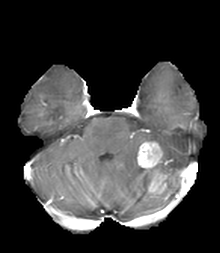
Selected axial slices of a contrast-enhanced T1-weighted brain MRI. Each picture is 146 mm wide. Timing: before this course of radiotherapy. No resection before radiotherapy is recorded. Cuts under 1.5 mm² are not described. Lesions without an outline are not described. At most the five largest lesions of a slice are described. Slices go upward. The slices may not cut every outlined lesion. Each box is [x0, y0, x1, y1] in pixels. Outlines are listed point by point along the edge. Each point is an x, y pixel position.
Slice 1: Metastasis in the left cerebellar hemisphere, 23 × 19 mm, outline 149,140 160,141 165,149 165,159 150,171 144,171 137,167 136,155 139,145; enhancing lesion in the left cerebellar hemisphere, 18 × 13 mm, outline 160,172 166,172 171,179 169,190 162,195 149,193 152,178.
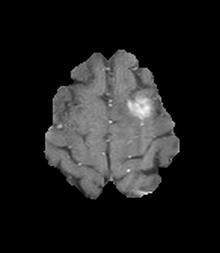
Slice 2: Metastasis in the left frontal lobe, 21 × 17 mm, outline 143,95 154,98 157,103 156,112 148,119 139,119 134,116 128,111 127,107 127,98 136,98.
{"metastases": "3, total 8.1 mL", "largest by volume": "23 × 19 mm in the left cerebellar hemisphere", "compartments": "1 supratentorial, 2 infratentorial"}